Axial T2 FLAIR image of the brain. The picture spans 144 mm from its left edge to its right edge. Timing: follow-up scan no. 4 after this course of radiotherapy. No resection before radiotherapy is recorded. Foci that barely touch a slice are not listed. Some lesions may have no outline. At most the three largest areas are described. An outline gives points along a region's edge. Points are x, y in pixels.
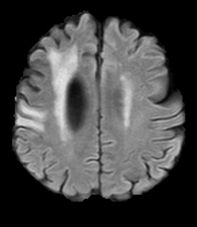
An area of bright signal 29 × 18 mm across, edema or treatment change, touches no outlined lesion on this slice. Extent of the bright signal: outline (72, 45) (76, 45) (77, 49) (72, 61) (64, 73) (64, 75) (55, 79) (52, 75) (51, 68) (47, 60) (50, 50) (51, 49) (63, 50). An area of bright signal 28 × 24 mm across, edema or treatment change, touches no outlined lesion on this slice. Extent of the bright signal: outline (20, 101) (23, 101) (27, 106) (47, 112) (48, 115) (44, 122) (45, 130) (43, 132) (37, 132) (25, 127) (17, 127) (15, 125) (17, 116) (30, 121) (32, 120) (30, 117) (27, 117) (19, 110).